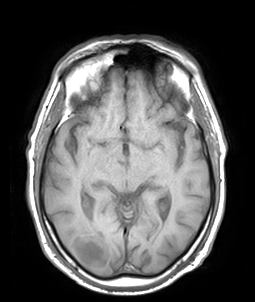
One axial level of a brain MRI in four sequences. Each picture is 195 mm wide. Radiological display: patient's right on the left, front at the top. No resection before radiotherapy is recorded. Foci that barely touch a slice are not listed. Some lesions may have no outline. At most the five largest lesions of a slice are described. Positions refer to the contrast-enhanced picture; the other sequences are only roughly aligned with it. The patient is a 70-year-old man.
Unenhanced T1-weighted image.
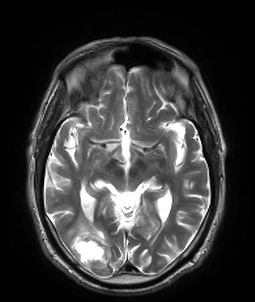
T2-weighted image.
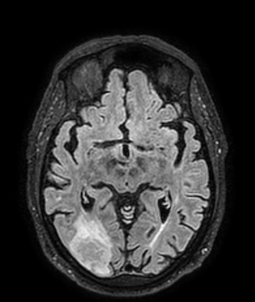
FLAIR image.
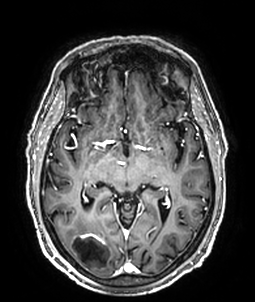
Contrast-enhanced T1-weighted image.
Findings: A largely necrotic metastasis, 33 × 26 mm, lies in the right parieto-occipital region. It is ring-enhancing with central necrosis. Bright T2/FLAIR signal (edema or treatment change) of 50 × 24 mm is outlined beside it.
Impression: Ring-enhancing lesion in the right parieto-occipital region.